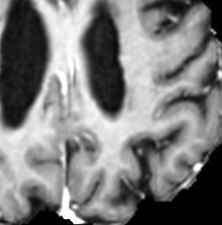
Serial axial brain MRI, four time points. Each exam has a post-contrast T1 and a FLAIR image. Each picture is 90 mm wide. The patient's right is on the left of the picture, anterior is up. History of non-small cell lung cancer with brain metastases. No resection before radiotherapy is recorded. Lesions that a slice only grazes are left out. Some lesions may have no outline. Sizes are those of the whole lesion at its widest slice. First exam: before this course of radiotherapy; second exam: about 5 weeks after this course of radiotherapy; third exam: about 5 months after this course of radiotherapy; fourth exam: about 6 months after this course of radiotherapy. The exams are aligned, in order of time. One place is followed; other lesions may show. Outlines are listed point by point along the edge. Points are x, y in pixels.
First exam: no lesion outlined at this place.
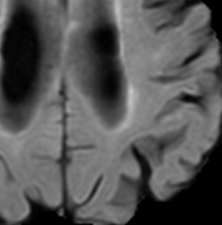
First exam, FLAIR image.
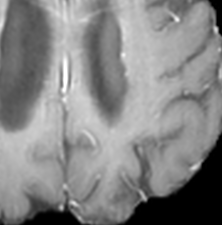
Second exam: no lesion outlined at this place.
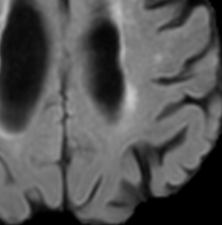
Second exam, FLAIR image.
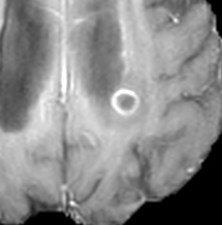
Third exam: 14 × 12 mm, 1.4 mL, outline 125,85 137,91 140,96 140,107 136,114 122,118 114,114 110,107 110,96.
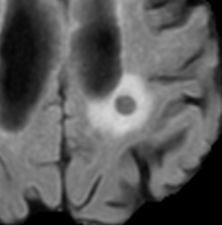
Third exam, FLAIR: edema 30 × 28 mm at this level, 7.1 mL in all.
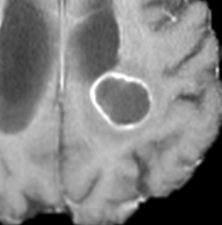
Fourth exam: 28 × 24 mm, 9.4 mL, outline 115,68 147,81 156,100 150,118 132,131 112,130 87,97 90,83.
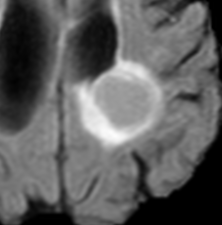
Fourth exam, FLAIR: edema 40 × 39 mm at this level, 17 mL in all.
A lesion in the left frontoparietal region is followed. On the second exam, it has no outline yet. On the third exam, it has newly appeared (14 mm). On the fourth exam, it increased from 14 to 28 mm (volume 1.4 to 9.4 mL).